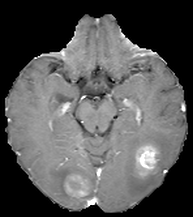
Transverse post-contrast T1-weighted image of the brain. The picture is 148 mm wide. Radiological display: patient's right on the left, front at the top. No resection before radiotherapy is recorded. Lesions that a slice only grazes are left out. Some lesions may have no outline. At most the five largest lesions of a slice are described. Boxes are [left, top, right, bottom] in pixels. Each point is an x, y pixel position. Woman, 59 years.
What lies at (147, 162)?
There is an enhancing mass in the left cerebral hemisphere, measuring 28 × 21 mm.
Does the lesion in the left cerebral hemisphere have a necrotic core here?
No necrotic core is outlined in it.